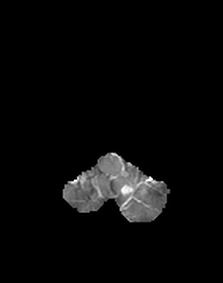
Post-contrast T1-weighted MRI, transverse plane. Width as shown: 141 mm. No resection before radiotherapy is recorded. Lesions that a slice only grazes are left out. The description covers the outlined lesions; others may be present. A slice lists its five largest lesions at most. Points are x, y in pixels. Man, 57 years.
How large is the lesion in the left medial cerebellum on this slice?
About 9 × 7 mm.
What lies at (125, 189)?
In the left medial cerebellum there is a metastasis, 9 × 7 mm.
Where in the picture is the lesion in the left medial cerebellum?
(125, 189).